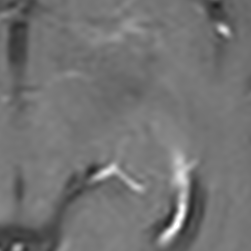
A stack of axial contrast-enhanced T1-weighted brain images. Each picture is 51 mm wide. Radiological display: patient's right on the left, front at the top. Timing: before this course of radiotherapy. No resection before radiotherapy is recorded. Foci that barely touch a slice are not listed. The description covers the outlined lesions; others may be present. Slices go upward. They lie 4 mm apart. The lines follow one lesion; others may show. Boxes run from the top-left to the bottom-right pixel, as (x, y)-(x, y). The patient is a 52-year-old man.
Slice 1: the lesion has no outline here.
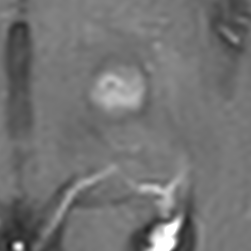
Slice 2: 11 × 10 mm, box (91, 66)-(146, 111).
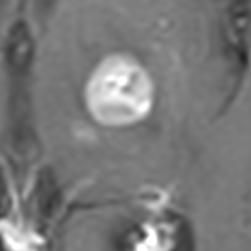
Slice 3: 16 × 15 mm, box (81, 49)-(160, 126).
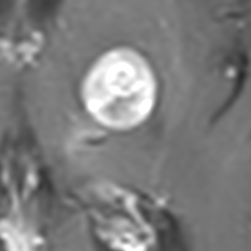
Slice 4: 19 × 18 mm, box (76, 44)-(165, 136).
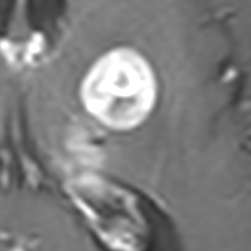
Slice 5: 19 × 18 mm, box (76, 47)-(165, 136).
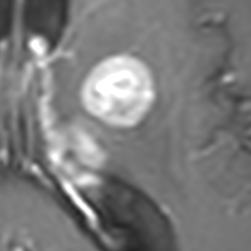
Slice 6: 18 × 16 mm, box (76, 52)-(160, 131).
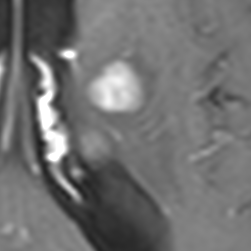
Slice 7: 11 × 11 mm, box (91, 61)-(141, 111).
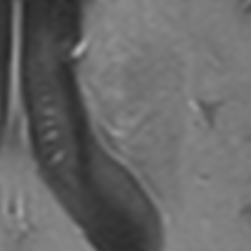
Slice 8: the lesion has no outline here.
- The images show an enhancing metastasis in the left deep gray matter.
- Overall size: 19 × 18 mm axially, 24 mm craniocaudally; volume 4.1 mL.
- The non-enhancing core makes up 6% of its volume.